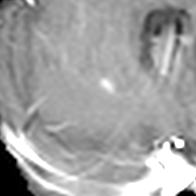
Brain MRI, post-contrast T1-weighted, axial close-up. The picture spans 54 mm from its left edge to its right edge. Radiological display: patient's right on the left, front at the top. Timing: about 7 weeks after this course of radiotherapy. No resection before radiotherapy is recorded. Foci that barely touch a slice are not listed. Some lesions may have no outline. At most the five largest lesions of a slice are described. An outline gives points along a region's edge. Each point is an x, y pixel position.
{"lesion 1": "enhancing nodule in the right cerebellar hemisphere, 5 × 4 mm; outline 103,78 109,78 116,84 117,89 113,94 99,87"}